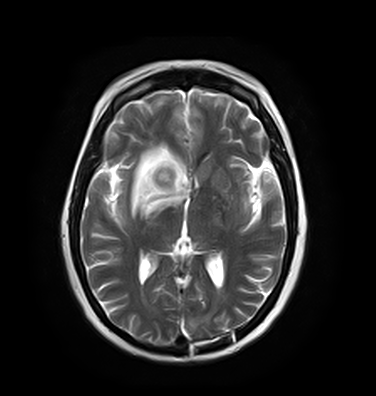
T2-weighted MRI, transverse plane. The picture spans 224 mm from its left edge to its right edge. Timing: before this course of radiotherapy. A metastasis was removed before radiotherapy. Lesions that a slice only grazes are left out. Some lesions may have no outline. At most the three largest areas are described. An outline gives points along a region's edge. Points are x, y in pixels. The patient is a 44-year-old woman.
- Edema of 52 × 40 mm surrounds a 22 × 19 mm lesion in the right cerebral hemisphere. Extent of the bright signal: outline (162, 138) (176, 146) (187, 160) (189, 201) (181, 209) (162, 211) (149, 222) (131, 218) (126, 194) (132, 161) (143, 147), with a gap at outline (163, 161) (179, 166) (179, 184) (172, 194) (158, 194) (151, 187) (151, 171).